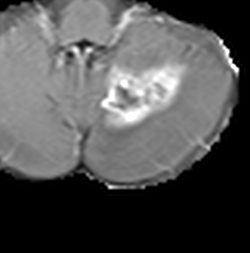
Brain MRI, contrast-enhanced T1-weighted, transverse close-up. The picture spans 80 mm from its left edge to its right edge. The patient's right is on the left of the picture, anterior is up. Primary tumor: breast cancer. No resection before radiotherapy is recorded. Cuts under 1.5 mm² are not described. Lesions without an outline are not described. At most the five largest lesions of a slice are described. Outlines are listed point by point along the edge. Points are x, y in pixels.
- A metastasis in the left cerebellar hemisphere measures 32 × 22 mm. It is partly non-enhancing, probably from necrosis. Position: outline (168, 57) (190, 69) (176, 101) (134, 128) (107, 128) (99, 101) (109, 69) (152, 66).